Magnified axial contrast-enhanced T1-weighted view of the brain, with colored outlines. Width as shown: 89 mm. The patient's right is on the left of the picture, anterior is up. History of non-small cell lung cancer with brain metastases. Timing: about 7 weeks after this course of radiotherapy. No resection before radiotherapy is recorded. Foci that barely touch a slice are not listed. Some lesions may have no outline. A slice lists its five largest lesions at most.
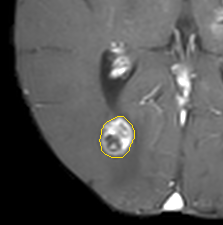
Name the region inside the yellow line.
An enhancing lesion in the right parieto-occipital region measures 17 × 13 mm.